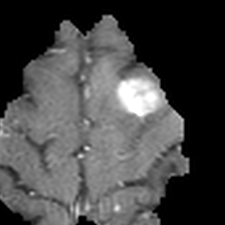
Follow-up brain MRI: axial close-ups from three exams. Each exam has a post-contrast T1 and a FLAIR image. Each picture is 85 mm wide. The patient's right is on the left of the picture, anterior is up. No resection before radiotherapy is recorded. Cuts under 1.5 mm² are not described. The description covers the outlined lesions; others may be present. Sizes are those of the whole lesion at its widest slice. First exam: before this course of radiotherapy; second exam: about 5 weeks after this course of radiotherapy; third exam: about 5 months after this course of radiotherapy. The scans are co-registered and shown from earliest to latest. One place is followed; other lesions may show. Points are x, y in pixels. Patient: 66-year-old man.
First exam: 21 × 17 mm, 2.3 mL, (140, 95).
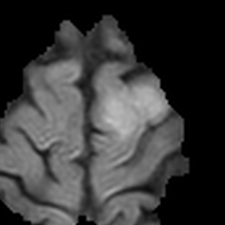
First exam, FLAIR image.
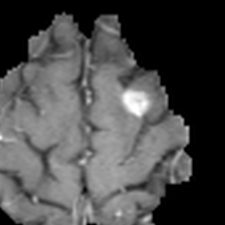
Second exam: 14 × 10 mm, 0.89 mL, (137, 103).
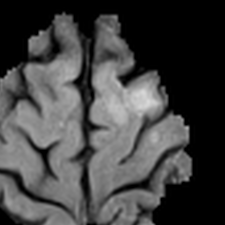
Second exam, FLAIR image.
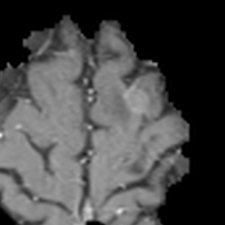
Third exam: 16 × 9 mm, 0.41 mL, faint, (137, 99).
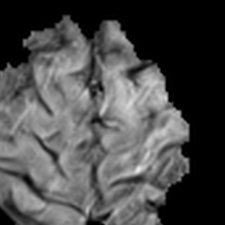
Third exam, FLAIR: edema 14 × 8 mm at this level, 3.1 mL in all.
- Target: a lesion in the left frontal lobe.
- On the second exam, it has shrunk from 21 to 14 mm.
- On the third exam, it measures 16 mm, previously 14 mm (volume 0.89 to 0.41 mL).
- Over the same time the edema decreased from 8.3 to 3.1 mL.